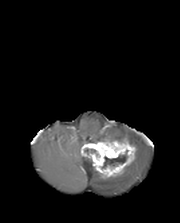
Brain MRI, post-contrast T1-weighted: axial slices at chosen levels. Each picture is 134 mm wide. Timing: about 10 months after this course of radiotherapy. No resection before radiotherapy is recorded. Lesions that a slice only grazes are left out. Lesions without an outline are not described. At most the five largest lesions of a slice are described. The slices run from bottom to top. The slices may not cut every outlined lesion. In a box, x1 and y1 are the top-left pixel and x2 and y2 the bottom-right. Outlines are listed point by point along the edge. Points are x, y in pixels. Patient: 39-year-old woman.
Slice 1: Metastasis in the left cerebellar hemisphere, 41 × 31 mm.
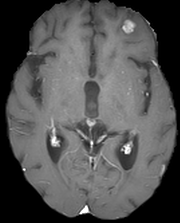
Slice 2: Metastasis at the surface of the left frontal lobe, 9 × 9 mm.
Number of metastases: two; total tumor volume 19 mL. The largest by volume lies in the left cerebellar hemisphere and measures 41 × 31 mm. One lies above the tentorium and one below it.